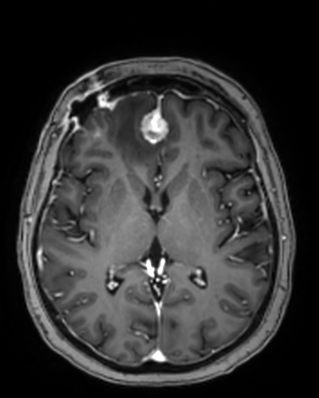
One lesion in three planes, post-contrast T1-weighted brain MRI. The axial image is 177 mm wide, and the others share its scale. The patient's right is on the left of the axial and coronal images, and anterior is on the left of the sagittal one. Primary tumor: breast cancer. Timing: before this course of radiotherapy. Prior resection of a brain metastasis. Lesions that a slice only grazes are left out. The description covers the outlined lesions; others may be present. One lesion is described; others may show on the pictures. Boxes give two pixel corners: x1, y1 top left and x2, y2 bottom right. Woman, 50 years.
Axial: 20 × 17 mm, box x1=140 y1=108 x2=169 y2=144.
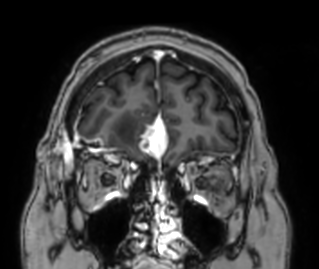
Coronal: 22 × 17 mm, box x1=138 y1=119 x2=169 y2=158.
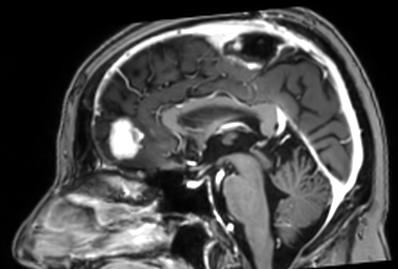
Sagittal: 23 × 20 mm, box x1=109 y1=118 x2=144 y2=158.
Findings: The images show an enhancing lesion in the paramedian frontal region. Overall size: 20 × 17 mm axially, 22 mm craniocaudally; volume 2.9 mL.